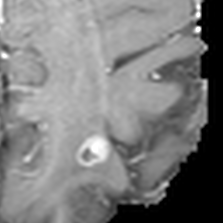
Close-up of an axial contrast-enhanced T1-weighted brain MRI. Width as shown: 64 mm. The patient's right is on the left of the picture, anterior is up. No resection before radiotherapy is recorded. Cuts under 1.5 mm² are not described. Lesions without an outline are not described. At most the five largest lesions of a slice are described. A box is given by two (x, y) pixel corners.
{"lesion 1": "enhancing nodule in the left parietal lobe, 12 × 9 mm, necrotic center; box (75, 136)-(111, 166)"}